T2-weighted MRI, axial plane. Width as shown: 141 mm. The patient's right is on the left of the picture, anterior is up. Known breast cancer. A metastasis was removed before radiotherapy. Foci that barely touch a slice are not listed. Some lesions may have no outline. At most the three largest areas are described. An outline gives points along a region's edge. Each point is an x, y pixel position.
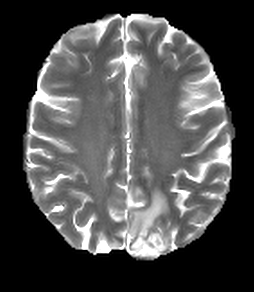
{"edema 1": "38 × 18 mm in the left parieto-occipital region; outline 156,187 167,196 167,211 164,214 159,214 153,220 153,223 142,233 142,234 147,237 154,246 150,247 146,243 145,243 138,251 131,251 128,245 140,233 137,230 131,230 132,212 133,210 140,210 144,208 150,202 150,194"}